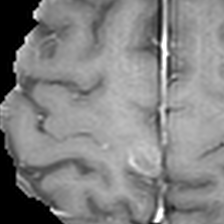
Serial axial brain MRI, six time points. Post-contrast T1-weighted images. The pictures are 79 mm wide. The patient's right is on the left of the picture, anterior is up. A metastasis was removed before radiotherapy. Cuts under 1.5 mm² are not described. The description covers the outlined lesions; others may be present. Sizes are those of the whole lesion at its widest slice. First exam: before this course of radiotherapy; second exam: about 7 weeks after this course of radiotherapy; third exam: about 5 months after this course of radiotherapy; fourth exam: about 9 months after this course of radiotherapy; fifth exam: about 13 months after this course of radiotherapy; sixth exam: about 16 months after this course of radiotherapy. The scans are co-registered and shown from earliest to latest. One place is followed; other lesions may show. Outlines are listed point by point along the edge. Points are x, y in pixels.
First exam: 11 × 8 mm, 0.25 mL, faint, outline (133, 141) (149, 141) (155, 147) (155, 157) (148, 161) (140, 154) (138, 160) (130, 163) (127, 160) (126, 150).
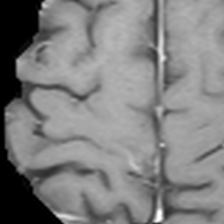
Second exam: 7 × 6 mm, 0.20 mL, faint, outline (131, 152) (140, 152) (144, 157) (137, 169) (130, 169) (126, 163) (127, 155).
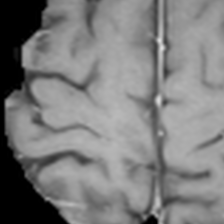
Third exam: no lesion outlined at this place.
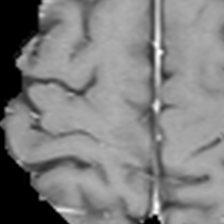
Fourth exam: no lesion outlined at this place.
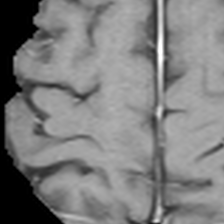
Fifth exam: no lesion outlined at this place.
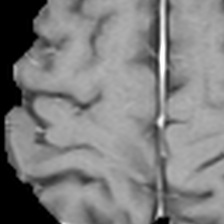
Sixth exam: no lesion outlined at this place.
The images follow a metastasis in the right frontoparietal region. On the second exam, it measures 7 mm against 11 mm before (volume 0.25 to 0.20 mL). On the third exam, it has no outline now; it measured 7 mm. On the fourth exam, it still has no outline. On the fifth exam, it still has no outline. On the sixth exam, it still has no outline.